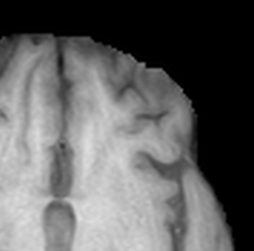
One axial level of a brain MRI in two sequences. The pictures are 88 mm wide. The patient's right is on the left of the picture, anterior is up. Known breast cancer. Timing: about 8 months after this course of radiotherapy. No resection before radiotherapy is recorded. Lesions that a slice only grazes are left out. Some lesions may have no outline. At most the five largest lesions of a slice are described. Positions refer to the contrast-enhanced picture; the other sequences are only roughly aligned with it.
Unenhanced T1-weighted image.
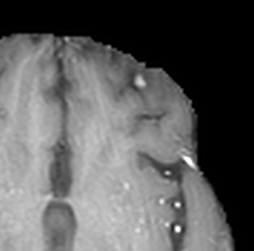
Post-contrast T1-weighted image.
- A metastasis, 7 × 4 mm, lies at the surface of the left frontal lobe.